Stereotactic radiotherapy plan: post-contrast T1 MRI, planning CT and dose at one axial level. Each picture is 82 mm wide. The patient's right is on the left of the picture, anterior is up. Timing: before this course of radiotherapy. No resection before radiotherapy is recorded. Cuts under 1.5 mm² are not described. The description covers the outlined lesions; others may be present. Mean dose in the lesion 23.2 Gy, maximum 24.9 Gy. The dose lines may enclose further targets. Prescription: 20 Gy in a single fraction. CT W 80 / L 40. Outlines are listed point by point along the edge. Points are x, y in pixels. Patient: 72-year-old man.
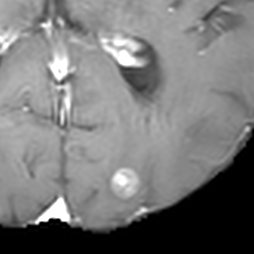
There is an enhancing metastasis in the left parieto-occipital region, measuring 12 × 10 mm. Position: outline (125, 165) (138, 173) (138, 192) (130, 200) (118, 200) (110, 189) (110, 176).
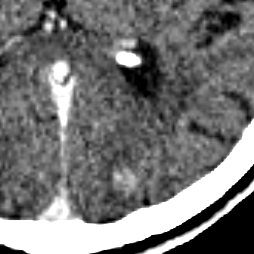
Planning CT at the same level.
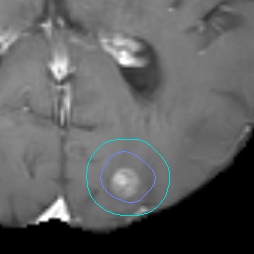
MRI with isodose lines: the blue line is the prescription dose and the cyan line half of it.
Findings: On this slice all or nearly all of the lesion lies inside the prescription line. The prescription dose covers 91% of the lesion's volume. The half-dose line encloses 27 × 26 mm on this slice.